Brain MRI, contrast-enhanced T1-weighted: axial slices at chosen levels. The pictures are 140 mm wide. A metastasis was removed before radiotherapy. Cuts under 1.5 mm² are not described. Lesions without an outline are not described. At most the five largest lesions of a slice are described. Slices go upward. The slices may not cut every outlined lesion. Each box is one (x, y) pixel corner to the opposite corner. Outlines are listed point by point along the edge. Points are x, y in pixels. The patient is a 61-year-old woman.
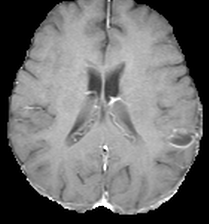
Slice 1: Outlined tissue at the operated site in the left temporoparietal region, 20 × 16 mm, outline 172,128 183,128 184,129 184,132 182,133 174,133 173,134 170,140 173,143 175,144 178,144 180,146 185,146 190,141 192,136 195,136 195,142 194,144 189,149 176,149 167,145 167,143 165,141 165,138 169,130.
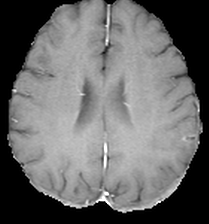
Slice 2: Outlined tissue at the site of surgery in the left parietal lobe, 6 × 5 mm, outline 184,135 187,137 188,141 186,142 180,141 181,136.
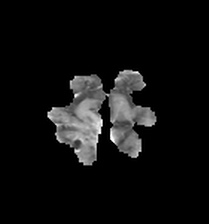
Slice 3: Lesion in the right frontoparietal region, 13 × 12 mm, outline 76,135 82,135 85,139 85,147 83,149 83,152 75,152 74,147 68,141 70,137 73,137.
- A single metastasis is outlined in the right frontoparietal region: 13 × 12 mm, 0.39 mL.
- Outlined tissue at the operated site in the left temporoparietal region measures 20 × 16 mm.